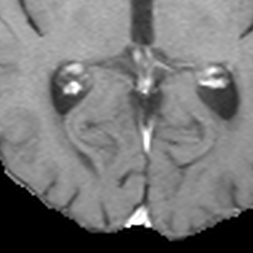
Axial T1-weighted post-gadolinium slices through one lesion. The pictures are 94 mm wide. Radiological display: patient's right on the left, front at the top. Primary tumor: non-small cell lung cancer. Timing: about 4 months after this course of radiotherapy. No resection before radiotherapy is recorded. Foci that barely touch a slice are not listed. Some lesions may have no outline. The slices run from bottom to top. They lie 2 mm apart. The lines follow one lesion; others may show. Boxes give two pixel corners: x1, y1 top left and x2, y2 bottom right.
Slice 1: the lesion has no outline here.
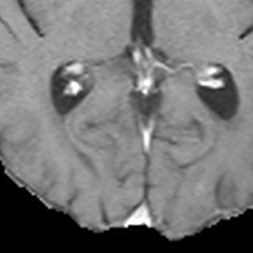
Slice 2: 5 × 5 mm, faint, box x1=193 y1=182 x2=206 y2=196.
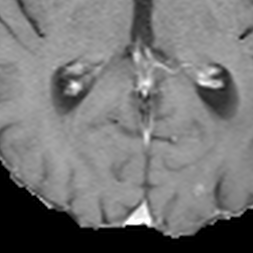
Slice 3: 5 × 4 mm, faint, box x1=193 y1=182 x2=204 y2=195.
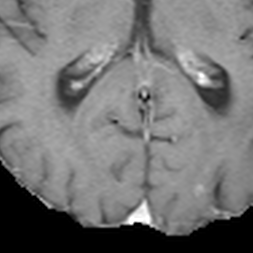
Slice 4: 5 × 5 mm, faint, box x1=193 y1=182 x2=206 y2=195.
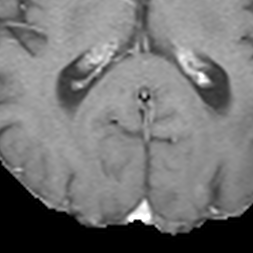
Slice 5: 4 mm, faint, box x1=193 y1=185 x2=203 y2=195.
- There is an enhancing lesion in the left parieto-occipital region.
- Overall size: 5 × 5 mm axially, 8 mm craniocaudally; volume 0.13 mL.